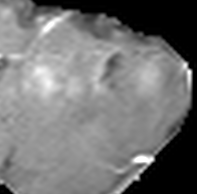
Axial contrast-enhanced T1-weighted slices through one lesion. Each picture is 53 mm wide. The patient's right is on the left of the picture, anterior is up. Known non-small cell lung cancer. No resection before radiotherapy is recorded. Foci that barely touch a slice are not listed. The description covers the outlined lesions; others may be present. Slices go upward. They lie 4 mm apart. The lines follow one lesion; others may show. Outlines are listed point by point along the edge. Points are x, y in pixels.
Slice 1: the lesion has no outline here.
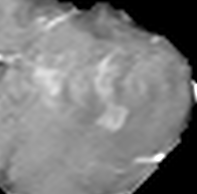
Slice 2: 22 × 8 mm, faint, outline 106,50 117,51 121,56 118,65 121,79 113,90 121,104 123,128 113,133 99,124 99,112 104,107 95,93 95,64.
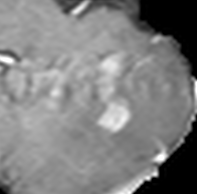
Slice 3: 23 × 12 mm, outline 115,50 125,56 116,90 128,99 133,121 124,132 104,136 99,131 101,105 95,97 95,79 99,63.
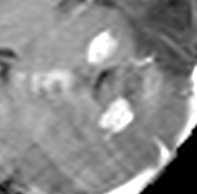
Slice 4: 29 × 11 mm in two parts, parts at outline 101,27 111,27 119,35 118,54 105,70 86,56 88,39 and outline 115,98 129,101 136,121 113,137 103,131 98,119.
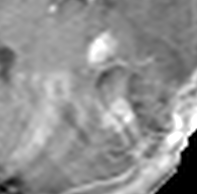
Slice 5: 28 × 12 mm in two parts, parts at outline 101,28 111,28 117,33 117,54 106,65 87,66 80,58 89,39 and outline 115,99 127,99 133,106 131,122 117,130 102,120.
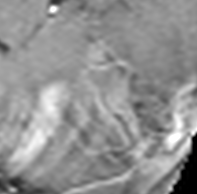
Slice 6: 9 × 7 mm, faint, outline 94,39 106,40 110,45 106,65 97,70 89,69 84,64 88,44.
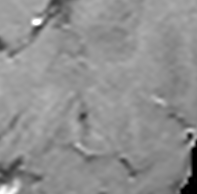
Slice 7: the lesion has no outline here.
The images show an enhancing lesion in the left cerebellar hemisphere. Overall size: 29 × 11 mm axially, 20 mm craniocaudally; volume 2.1 mL.